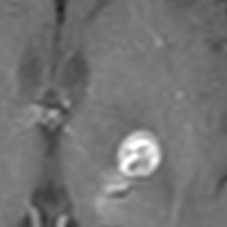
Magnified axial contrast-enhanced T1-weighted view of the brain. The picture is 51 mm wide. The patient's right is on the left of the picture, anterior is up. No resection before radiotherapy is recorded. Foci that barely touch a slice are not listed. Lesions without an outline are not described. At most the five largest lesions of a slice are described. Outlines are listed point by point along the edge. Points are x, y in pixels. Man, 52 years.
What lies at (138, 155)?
In the left deep gray matter there is an enhancing lesion, 11 × 10 mm.
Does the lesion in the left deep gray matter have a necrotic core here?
No necrotic core is outlined in it.
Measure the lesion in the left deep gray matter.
About 11 × 10 mm.